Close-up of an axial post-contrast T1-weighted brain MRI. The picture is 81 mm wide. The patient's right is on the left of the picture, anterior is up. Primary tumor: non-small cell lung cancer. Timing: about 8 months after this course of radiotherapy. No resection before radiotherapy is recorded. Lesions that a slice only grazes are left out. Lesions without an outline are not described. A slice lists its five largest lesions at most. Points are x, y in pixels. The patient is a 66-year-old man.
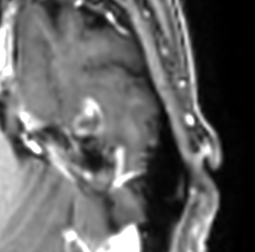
There is an enhancing metastasis in the left temporal lobe, measuring 14 × 11 mm. Its center does not enhance, in keeping with necrosis. Position: (91, 120).